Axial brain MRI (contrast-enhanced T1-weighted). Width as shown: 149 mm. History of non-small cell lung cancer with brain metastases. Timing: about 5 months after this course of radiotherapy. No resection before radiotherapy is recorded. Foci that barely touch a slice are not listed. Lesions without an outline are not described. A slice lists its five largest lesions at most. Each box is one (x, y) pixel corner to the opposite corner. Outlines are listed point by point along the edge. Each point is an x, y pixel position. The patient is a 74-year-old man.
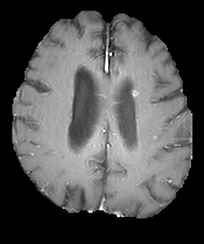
In the left frontal lobe there is a metastasis, 6 × 5 mm. In the picture: outline 134,90 136,90 139,92 139,96 138,96 137,97 133,97 132,96 132,95 131,94. In the left frontoparietal region there is a lesion, 4 mm. It is faint on this slice. In the picture: box (153, 135) to (157, 139).